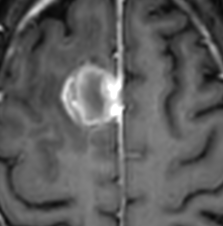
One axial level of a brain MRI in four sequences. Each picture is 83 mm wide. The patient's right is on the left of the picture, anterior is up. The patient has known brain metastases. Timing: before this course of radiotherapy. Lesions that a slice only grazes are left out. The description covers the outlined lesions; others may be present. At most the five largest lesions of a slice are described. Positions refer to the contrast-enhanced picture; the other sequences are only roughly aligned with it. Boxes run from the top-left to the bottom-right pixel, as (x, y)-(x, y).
Post-contrast T1-weighted image.
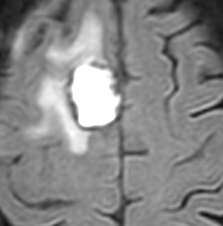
FLAIR image.
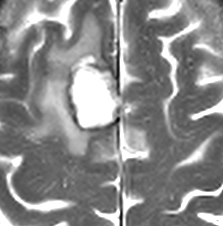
T2-weighted image.
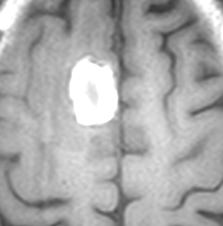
Pre-contrast T1-weighted image.
An enhancing lesion in the right frontal lobe measures 29 × 22 mm. It has a non-enhancing center. Bright T2/FLAIR signal (edema or treatment change) of 53 × 27 mm surrounds it. Location in the picture: box (61, 61)-(122, 136).